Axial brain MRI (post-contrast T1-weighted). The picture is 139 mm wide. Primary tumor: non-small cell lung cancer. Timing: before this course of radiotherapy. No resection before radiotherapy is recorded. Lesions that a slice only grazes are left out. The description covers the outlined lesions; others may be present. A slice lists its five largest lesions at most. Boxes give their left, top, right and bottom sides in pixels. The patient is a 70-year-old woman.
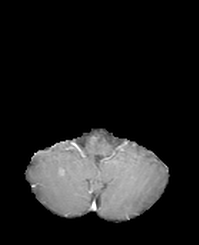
A poorly enhancing lesion, 9 × 8 mm, lies in the right cerebellar hemisphere. In the picture: box left=56, top=166, right=69, bottom=177.